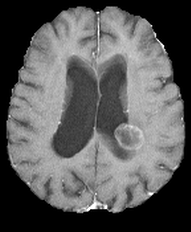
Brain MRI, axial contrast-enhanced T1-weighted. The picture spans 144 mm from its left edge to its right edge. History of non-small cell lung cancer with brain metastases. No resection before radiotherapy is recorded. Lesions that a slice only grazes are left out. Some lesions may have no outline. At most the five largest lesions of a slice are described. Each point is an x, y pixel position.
{"lesion 1": "lesion in the left frontoparietal region, 24 × 20 mm, rim-enhancing; (129, 137)"}